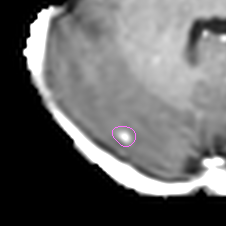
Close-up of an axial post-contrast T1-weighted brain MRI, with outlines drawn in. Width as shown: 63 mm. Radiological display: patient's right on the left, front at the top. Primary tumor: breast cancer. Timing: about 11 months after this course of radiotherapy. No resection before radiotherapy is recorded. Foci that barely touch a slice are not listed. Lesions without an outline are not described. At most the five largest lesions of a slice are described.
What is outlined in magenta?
A metastasis near the tentorium on the right measures 7 × 5 mm.